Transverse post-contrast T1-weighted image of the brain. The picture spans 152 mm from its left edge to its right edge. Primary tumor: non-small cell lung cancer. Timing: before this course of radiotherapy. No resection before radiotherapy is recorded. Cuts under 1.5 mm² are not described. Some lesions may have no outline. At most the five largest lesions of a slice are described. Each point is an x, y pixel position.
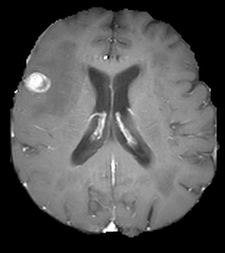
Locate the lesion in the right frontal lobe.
(36, 82).
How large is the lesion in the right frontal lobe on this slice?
About 23 × 19 mm.